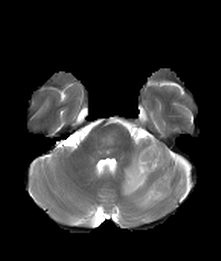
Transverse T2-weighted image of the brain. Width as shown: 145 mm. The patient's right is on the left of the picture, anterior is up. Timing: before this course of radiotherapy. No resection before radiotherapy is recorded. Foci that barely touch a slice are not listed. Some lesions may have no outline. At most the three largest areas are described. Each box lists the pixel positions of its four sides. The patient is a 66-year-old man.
Bright signal of 24 × 16 mm, edema or treatment change, borders a 21 × 17 mm lesion in the left cerebellar hemisphere. Extent of the bright signal: box left=122, top=160, right=146, bottom=196. Bright signal of 7 × 4 mm, edema or treatment change, borders an 18 × 14 mm lesion in the left cerebellar hemisphere. Extent of the bright signal: box left=141, top=197, right=149, bottom=206.